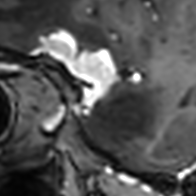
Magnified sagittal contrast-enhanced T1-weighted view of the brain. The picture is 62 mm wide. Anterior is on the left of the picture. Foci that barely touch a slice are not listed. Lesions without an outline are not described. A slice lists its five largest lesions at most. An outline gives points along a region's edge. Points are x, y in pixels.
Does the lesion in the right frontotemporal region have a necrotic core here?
No necrotic core is outlined in it.
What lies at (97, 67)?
An enhancing mass in the right frontotemporal region measures 30 × 22 mm.
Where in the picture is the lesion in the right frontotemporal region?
Outline 57,27 71,28 81,52 107,49 112,53 119,79 106,99 89,103 85,92 89,86 81,75 50,56 29,55 41,37.